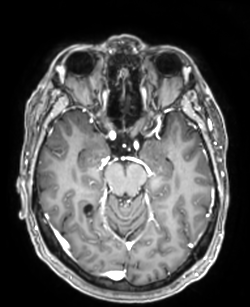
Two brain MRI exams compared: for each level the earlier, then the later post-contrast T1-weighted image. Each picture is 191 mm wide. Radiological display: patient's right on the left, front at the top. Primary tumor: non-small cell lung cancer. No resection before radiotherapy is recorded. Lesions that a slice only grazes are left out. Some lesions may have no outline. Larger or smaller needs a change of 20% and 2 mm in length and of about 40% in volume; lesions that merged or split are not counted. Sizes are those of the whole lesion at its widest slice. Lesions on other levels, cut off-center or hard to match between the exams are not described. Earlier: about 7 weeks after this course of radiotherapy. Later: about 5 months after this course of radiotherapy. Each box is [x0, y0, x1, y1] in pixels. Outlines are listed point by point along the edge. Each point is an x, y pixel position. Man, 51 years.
Level 1, earlier: lesion near the tentorium on the right, 3 mm, faint, box [88, 213, 91, 215].
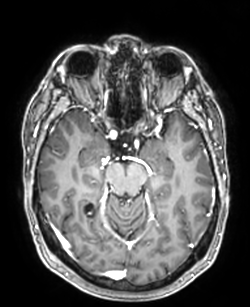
Level 1, later: the lesion near the tentorium on the right has grown from 3 to 6 mm, box [88, 212, 93, 215].
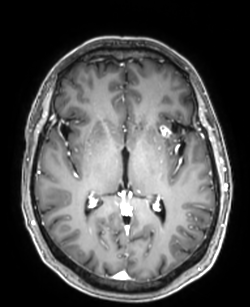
Level 2, earlier: lesion in the left subinsular region, 12 mm, outline 161,125 165,125 170,128 172,132 170,138 165,138 162,136 159,129.
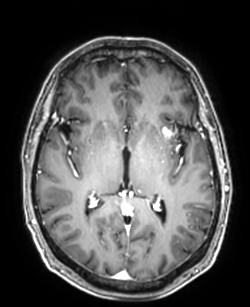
Level 2, later: the lesion in the left subinsular region measures 13 mm against 12 mm before (volume 0.50 to 0.40 mL), outline 164,127 172,132 175,130 178,130 179,133 168,140 164,137 162,133 162,129.
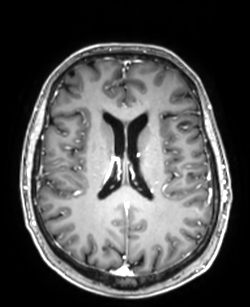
Level 3, earlier: lesion in the left frontal lobe, 7 mm, outline 184,125 189,125 189,128 188,129 181,128.
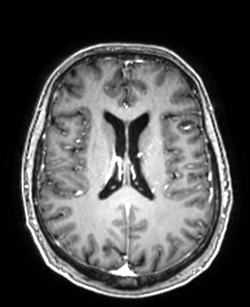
Level 3, later: the lesion in the left frontal lobe increased from 7 to 10 mm (volume 0.07 to 0.14 mL), outline 188,125 190,125 191,128 187,131 182,129 180,129 180,127 185,128.
{"outlined metastases": "3 earlier, 3 later", "their volume": "0.58 to 0.58 mL", "changes": "two larger"}